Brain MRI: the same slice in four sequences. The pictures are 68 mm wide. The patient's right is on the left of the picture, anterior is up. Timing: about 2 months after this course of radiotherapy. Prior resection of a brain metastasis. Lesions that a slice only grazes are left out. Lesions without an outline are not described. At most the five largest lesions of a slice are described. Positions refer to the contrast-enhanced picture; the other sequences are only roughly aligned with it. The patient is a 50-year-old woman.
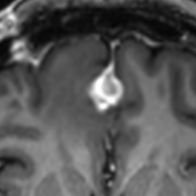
Post-contrast T1-weighted image.
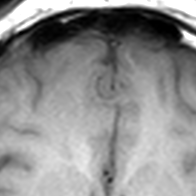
Pre-contrast T1-weighted image.
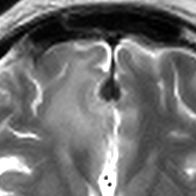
T2-weighted image.
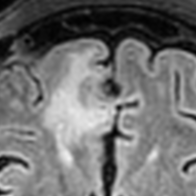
T2 FLAIR image.
There is an enhancing lesion in the paramedian frontal region, measuring 18 × 15 mm. Its center does not enhance, in keeping with necrosis. Bright T2/FLAIR signal (edema or treatment change) of 36 × 23 mm surrounds it.